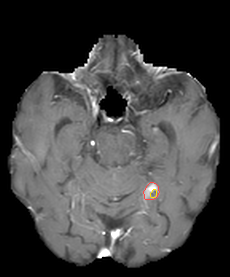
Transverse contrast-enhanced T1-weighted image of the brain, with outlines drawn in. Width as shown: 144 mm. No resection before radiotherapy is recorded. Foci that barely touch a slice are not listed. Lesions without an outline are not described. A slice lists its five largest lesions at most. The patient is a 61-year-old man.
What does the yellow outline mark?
The necrotic core, 5 × 4 mm.
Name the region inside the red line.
An enhancing lesion in the left cerebral hemisphere measures 11 × 9 mm. A necrotic, non-enhancing core lies within it.